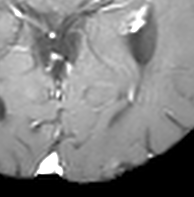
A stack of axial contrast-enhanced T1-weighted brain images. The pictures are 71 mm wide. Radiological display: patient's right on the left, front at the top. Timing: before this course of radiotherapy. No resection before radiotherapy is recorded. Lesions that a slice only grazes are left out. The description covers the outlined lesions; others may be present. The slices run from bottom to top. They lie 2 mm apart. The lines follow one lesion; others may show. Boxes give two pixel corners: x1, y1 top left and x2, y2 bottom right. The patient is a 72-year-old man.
Slice 1: the lesion has no outline here.
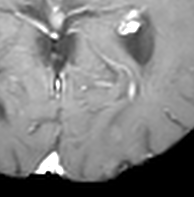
Slice 2: 7 × 5 mm, faint, box x1=109 y1=125 x2=122 y2=144.
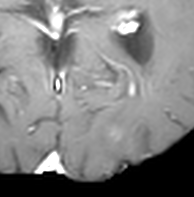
Slice 3: 8 × 7 mm, faint, box x1=103 y1=124 x2=122 y2=144.
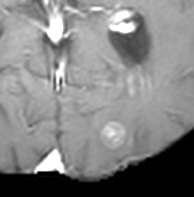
Slice 4: 11 × 9 mm, box x1=100 y1=122 x2=125 y2=147.
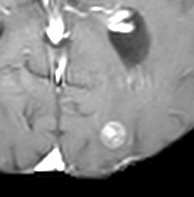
Slice 5: 12 × 11 mm, box x1=100 y1=122 x2=128 y2=149.
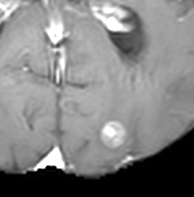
Slice 6: 12 × 10 mm, box x1=100 y1=119 x2=125 y2=149.
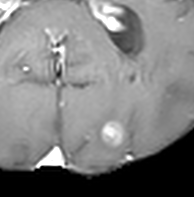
Slice 7: 10 × 10 mm, box x1=100 y1=122 x2=125 y2=147.
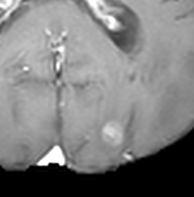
Slice 8: 9 × 8 mm, box x1=103 y1=122 x2=122 y2=144.
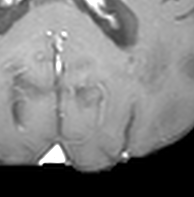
Slice 9: the lesion has no outline here.
The images show an enhancing nodule in the left parieto-occipital region. It measures 12 × 11 mm in the axial plane and 14 mm in total height, with a volume of 0.83 mL.